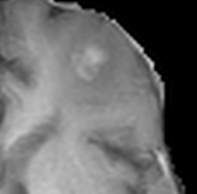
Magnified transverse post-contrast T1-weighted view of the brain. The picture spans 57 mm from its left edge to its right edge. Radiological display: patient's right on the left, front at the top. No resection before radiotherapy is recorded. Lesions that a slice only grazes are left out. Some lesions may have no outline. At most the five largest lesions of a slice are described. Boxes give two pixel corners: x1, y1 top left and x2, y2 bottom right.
Findings: There is a faint lesion in the left frontal lobe, measuring 11 × 9 mm. Position: box x1=75 y1=44 x2=106 y2=80.
Impression: Poorly enhancing lesion in the left frontal lobe.